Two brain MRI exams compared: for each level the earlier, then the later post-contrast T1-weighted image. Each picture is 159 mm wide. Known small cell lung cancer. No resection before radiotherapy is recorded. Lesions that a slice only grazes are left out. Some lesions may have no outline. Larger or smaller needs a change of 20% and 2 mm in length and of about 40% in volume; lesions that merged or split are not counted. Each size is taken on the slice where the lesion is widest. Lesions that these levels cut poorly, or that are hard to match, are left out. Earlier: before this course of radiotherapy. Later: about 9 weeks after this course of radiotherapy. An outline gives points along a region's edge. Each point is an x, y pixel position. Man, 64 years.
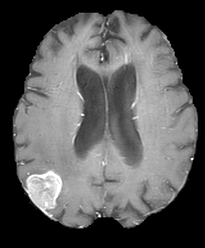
Level 1, earlier: lesion in the right parieto-occipital region, 36 mm, outline 48,170 60,174 63,188 56,208 44,213 30,199 25,182 29,175.
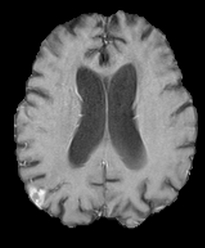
Level 1, later: the lesion in the right parieto-occipital region decreased from 36 to 19 mm, outline 30,186 34,186 37,189 44,189 45,191 45,195 43,197 44,201 41,205 41,208 37,208 29,200 29,187.
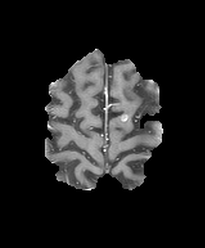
Level 2, earlier: lesion in the left frontal lobe, 8 mm, outline 123,114 128,114 130,116 127,122 122,122 120,120 120,116.
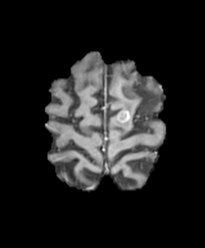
Level 2, later: the lesion in the left frontal lobe is larger: 12 mm, previously 8 mm (volume 0.24 to 0.66 mL), outline 123,109 130,112 130,119 127,122 118,122 117,113.
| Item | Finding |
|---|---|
| Changes | one larger, one smaller |